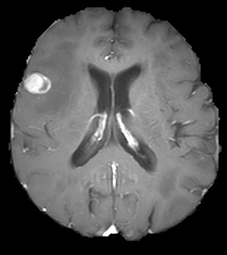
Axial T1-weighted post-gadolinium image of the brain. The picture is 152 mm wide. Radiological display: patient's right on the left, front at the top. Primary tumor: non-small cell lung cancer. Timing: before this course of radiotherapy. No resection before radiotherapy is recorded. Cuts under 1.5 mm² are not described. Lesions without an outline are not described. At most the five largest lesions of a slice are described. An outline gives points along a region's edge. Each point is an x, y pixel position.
There is an enhancing mass in the right frontal lobe, measuring 20 × 15 mm. Location in the picture: outline (32, 73) (42, 73) (51, 79) (52, 87) (48, 93) (31, 94) (24, 88) (24, 80) (27, 75).